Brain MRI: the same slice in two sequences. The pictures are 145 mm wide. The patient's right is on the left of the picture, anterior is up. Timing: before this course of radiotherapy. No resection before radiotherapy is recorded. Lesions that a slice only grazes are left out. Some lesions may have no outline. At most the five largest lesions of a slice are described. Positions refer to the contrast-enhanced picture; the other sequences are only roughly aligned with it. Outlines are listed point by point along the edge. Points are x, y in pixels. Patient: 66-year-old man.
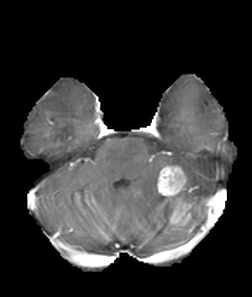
T1-weighted post-gadolinium image.
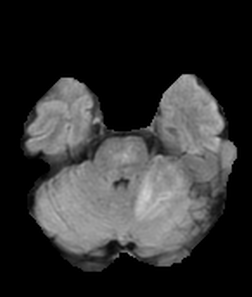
FLAIR image.
- Two lesions are outlined on this slice.
- An enhancing mass, 23 × 19 mm, lies in the left cerebellar hemisphere. T2/FLAIR-bright signal of 21 × 14 mm, in keeping with edema, is outlined beside it. In the picture: outline 170,164 184,166 189,185 174,198 165,199 157,195 155,183 159,170.
- In the left cerebellar hemisphere there is an enhancing metastasis, 17 × 14 mm. Location in the picture: outline 186,199 196,209 194,221 186,227 169,224 174,207.